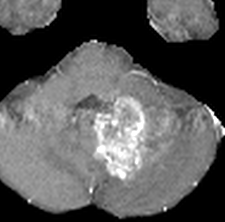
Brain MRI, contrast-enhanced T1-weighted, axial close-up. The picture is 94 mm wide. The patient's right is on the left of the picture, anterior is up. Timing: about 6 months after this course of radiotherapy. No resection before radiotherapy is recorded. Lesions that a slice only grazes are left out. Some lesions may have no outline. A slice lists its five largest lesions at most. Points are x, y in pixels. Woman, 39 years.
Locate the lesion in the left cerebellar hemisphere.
(129, 135).
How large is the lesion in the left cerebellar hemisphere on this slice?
About 39 × 33 mm.
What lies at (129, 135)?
In the left cerebellar hemisphere there is an enhancing mass, 39 × 33 mm.